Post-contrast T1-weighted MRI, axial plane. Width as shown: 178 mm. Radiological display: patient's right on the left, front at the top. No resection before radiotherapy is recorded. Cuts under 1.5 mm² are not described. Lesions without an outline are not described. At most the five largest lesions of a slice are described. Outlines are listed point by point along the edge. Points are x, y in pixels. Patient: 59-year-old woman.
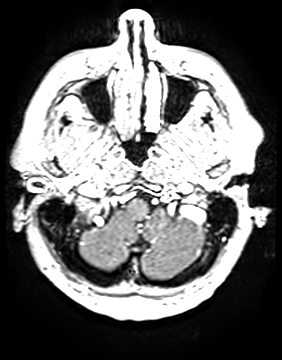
There is a lesion in the left cerebellar hemisphere, measuring 10 × 6 mm. Its enhancement is faint at this level. Location in the picture: outline (165, 218) (169, 218) (171, 224) (166, 229) (158, 229) (159, 224).